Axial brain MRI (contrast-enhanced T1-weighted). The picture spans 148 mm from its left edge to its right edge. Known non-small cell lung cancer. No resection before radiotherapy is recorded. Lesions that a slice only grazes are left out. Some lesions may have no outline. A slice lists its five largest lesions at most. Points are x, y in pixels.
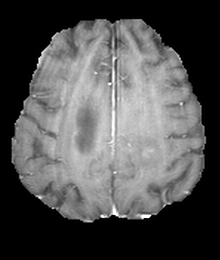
There is a faint lesion in the left frontoparietal region, measuring 10 × 8 mm. Position: (148, 151).